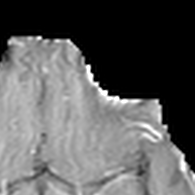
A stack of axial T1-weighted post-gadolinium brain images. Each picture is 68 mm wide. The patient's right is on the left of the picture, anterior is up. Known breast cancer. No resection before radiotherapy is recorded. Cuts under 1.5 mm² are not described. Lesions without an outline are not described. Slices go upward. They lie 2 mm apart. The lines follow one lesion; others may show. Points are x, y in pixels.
Slice 1: the lesion has no outline here.
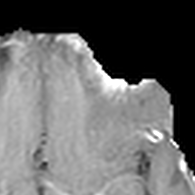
Slice 2: 8 × 4 mm, (72, 41).
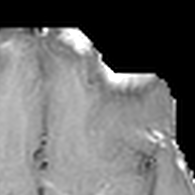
Slice 3: 14 × 7 mm, (76, 40).
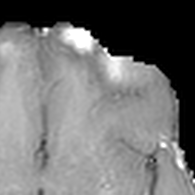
Slice 4: 14 × 10 mm, (79, 39).
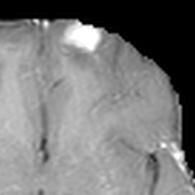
Slice 5: 15 × 12 mm, (82, 37).
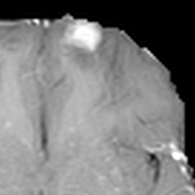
Slice 6: 15 × 12 mm, (82, 33).
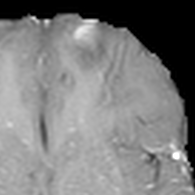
Slice 7: 10 × 8 mm, (84, 33).
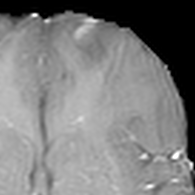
Slice 8: 10 × 6 mm, (88, 27).
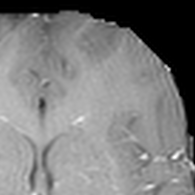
Slice 9: 7 × 4 mm, faint, (88, 24).
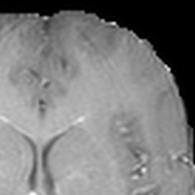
Slice 10: the lesion has no outline here.
- The images show an enhancing metastasis in the left frontal lobe.
- It measures 15 × 12 mm in the axial plane and 16 mm in total height, with a volume of 1.1 mL.